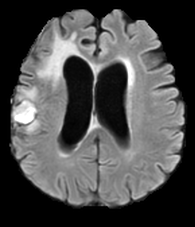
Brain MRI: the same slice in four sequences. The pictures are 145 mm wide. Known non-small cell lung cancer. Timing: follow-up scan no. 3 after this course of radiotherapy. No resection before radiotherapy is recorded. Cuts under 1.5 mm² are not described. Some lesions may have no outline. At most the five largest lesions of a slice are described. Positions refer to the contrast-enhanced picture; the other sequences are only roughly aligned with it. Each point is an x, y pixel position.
T2 FLAIR image.
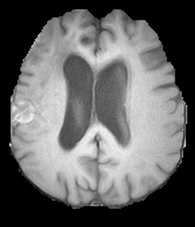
Pre-contrast T1-weighted image.
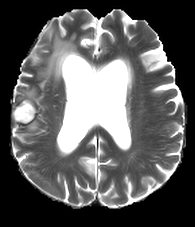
T2-weighted image.
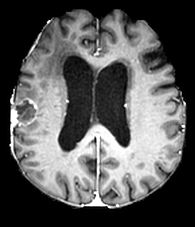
Post-contrast T1-weighted image.
A centrally necrotic metastasis, 22 × 18 mm, lies in the right frontoparietal region. A rim of enhancement surrounds a non-enhancing core. T2/FLAIR-bright signal of 10 × 9 mm, in keeping with edema, is outlined beside it. In the picture: (26, 111).